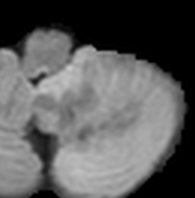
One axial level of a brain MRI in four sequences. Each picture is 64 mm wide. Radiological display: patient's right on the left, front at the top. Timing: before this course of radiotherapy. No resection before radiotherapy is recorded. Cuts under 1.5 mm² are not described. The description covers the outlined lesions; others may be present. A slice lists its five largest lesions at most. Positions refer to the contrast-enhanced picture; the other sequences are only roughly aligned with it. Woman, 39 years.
FLAIR image.
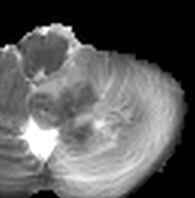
T2-weighted image.
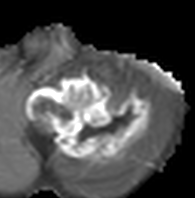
Post-contrast T1-weighted image.
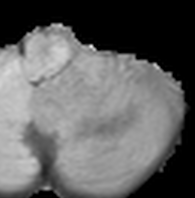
Pre-contrast T1-weighted image.
A metastasis, 42 × 30 mm, lies in the left cerebellar hemisphere. It is partly non-enhancing, probably from necrosis. Edema of 44 × 22 mm is outlined next to it on this slice.